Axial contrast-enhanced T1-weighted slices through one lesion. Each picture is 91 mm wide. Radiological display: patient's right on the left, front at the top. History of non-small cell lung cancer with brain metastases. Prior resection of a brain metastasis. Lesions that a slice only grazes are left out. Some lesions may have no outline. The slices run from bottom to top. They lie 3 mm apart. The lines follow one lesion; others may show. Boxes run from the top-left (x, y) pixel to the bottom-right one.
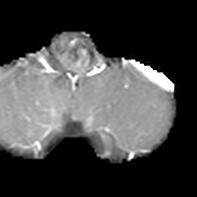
Slice 1: the lesion has no outline here.
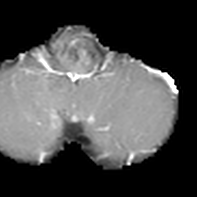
Slice 2: 8 × 7 mm, faint, box (49, 113) to (62, 129).
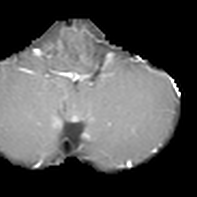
Slice 3: 8 × 6 mm, faint, box (49, 114) to (62, 129).
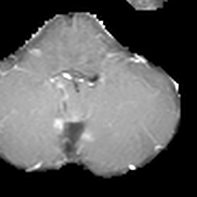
Slice 4: 7 × 6 mm, box (53, 118) to (64, 131).
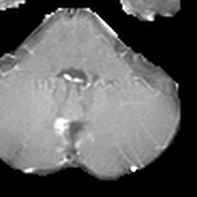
Slice 5: 10 × 8 mm, box (51, 118) to (69, 135).
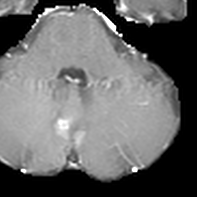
Slice 6: 12 × 10 mm, box (53, 116) to (73, 140).
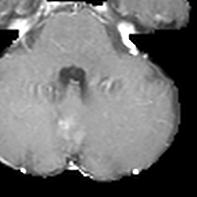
Slice 7: 11 × 8 mm, faint, box (57, 118) to (73, 140).
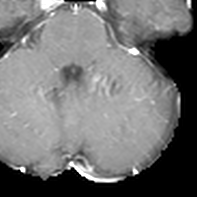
Slice 8: the lesion has no outline here.
The images show a metastasis in the right medial cerebellum. It measures 12 × 10 mm in the axial plane and 18 mm in total height, with a volume of 0.78 mL.